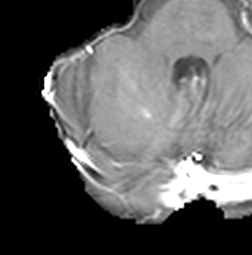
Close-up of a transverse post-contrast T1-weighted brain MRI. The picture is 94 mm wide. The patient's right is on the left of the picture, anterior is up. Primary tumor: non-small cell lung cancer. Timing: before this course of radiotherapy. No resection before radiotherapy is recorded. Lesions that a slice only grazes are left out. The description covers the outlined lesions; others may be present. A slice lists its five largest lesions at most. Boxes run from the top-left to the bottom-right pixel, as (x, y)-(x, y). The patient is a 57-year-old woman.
Findings: There is a lesion in the right cerebellar hemisphere, measuring 5 mm. Its enhancement is faint at this level. In the picture: box (141, 109)-(152, 120).
Impression: Faint lesion in the right cerebellar hemisphere.